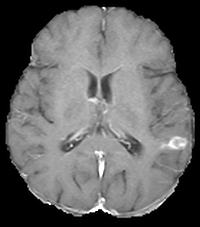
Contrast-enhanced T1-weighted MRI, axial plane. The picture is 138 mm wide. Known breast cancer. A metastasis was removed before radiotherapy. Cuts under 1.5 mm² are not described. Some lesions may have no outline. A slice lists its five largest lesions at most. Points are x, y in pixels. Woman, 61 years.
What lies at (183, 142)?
In the left temporoparietal region there is enhancing tissue at the site of surgery, 21 × 12 mm.
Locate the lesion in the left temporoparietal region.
(183, 142).
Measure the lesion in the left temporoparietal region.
About 21 × 12 mm.